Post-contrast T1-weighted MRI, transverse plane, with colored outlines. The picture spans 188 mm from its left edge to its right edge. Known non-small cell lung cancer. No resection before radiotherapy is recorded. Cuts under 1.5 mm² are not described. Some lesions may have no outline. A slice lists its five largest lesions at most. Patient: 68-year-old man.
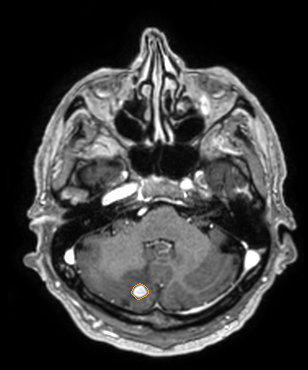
Orange: tumor.
There is an enhancing lesion in the right cerebellar hemisphere, measuring 10 × 9 mm.